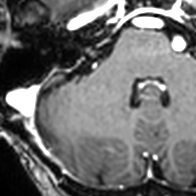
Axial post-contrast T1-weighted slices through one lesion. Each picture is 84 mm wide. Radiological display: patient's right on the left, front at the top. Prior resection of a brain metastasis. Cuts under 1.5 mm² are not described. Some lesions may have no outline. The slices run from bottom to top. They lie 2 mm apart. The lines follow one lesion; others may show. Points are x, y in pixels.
Slice 1: the lesion has no outline here.
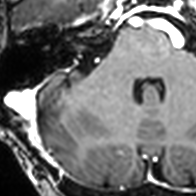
Slice 2: 3 mm, (64, 96).
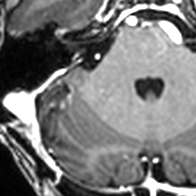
Slice 3: 11 × 5 mm, (67, 100).
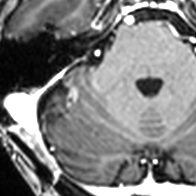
Slice 4: 8 × 4 mm, (74, 94).
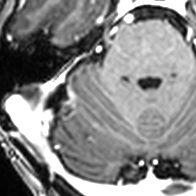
Slice 5: 8 × 5 mm, (73, 96).
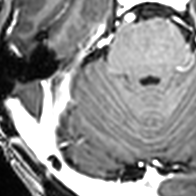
Slice 6: the lesion has no outline here.
There is enhancing tissue at the operated site in the right cerebellar hemisphere. It measures 11 × 5 mm in the axial plane and 9 mm in total height, with a volume of 0.18 mL.